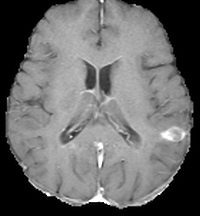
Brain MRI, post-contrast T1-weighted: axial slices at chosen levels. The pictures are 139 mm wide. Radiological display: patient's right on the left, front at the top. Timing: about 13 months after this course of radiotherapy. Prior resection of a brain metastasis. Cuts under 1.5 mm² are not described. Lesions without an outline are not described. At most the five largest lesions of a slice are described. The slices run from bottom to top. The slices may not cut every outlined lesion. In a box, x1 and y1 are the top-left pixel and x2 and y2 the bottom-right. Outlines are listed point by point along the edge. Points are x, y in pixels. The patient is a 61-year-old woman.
Slice 1: Enhancing tissue at the site of surgery in the left temporoparietal region, 20 × 12 mm.
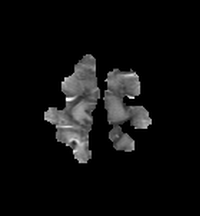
Slice 2: Poorly enhancing lesion in the right frontoparietal region, 13 × 11 mm, box x1=66 y1=137 x2=81 y2=155.
One metastasis of 13 × 11 mm (0.24 mL) lies in the right frontoparietal region. Outlined tissue at the operated site in the left temporoparietal region measures 21 × 12 mm.